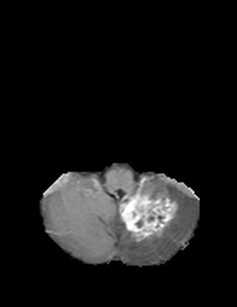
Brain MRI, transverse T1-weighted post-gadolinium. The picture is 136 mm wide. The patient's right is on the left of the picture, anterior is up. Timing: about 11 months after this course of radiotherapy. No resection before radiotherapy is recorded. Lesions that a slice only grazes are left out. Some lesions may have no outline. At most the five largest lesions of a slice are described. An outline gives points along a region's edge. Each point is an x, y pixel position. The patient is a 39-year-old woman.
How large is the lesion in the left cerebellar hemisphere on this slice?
About 35 × 31 mm.
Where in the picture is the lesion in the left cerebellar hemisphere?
Outline 141,182 165,186 179,211 160,236 137,241 121,218 121,206.
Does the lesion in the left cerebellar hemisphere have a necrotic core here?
Yes, a necrotic core is outlined in it.